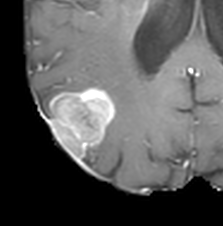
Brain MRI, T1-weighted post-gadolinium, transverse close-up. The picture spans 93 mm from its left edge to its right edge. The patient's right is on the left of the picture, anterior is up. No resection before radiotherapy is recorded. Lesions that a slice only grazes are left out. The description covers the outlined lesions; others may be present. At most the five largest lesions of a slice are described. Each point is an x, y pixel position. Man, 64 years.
Findings: In the right parieto-occipital region there is an enhancing metastasis, 34 × 29 mm. Location in the picture: (79, 120).
Impression: Metastasis in the right parieto-occipital region.